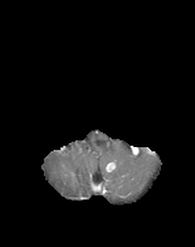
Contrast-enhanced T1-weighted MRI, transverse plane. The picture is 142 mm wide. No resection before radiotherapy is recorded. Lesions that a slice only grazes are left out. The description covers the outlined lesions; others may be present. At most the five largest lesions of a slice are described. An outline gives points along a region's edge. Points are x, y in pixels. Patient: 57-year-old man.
Findings: In the left medial cerebellum there is a metastasis, 10 × 8 mm. Position: outline 109,162 115,162 117,164 116,170 112,173 107,173 105,170 105,166.
Impression: Enhancing lesion in the left medial cerebellum.